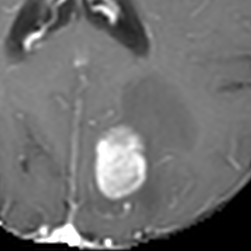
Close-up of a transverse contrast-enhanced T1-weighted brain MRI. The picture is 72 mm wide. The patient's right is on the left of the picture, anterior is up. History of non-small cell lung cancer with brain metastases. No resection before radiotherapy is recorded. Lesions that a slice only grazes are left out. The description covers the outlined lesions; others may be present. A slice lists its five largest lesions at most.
Findings: In the left parieto-occipital region there is an enhancing mass, 22 × 18 mm.
Impression: Enhancing lesion in the left parieto-occipital region.